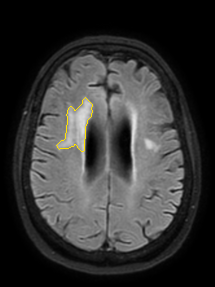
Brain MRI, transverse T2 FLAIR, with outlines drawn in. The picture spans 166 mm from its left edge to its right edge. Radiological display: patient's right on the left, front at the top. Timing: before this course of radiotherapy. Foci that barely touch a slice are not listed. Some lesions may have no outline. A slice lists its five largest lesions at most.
Yellow: edema.